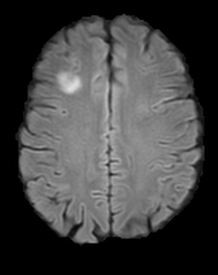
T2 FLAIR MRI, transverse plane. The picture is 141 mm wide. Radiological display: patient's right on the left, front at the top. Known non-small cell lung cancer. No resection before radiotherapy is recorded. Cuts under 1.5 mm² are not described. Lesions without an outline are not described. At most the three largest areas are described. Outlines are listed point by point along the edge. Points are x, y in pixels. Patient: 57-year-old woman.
- Edema of 19 × 14 mm surrounds a 7 × 6 mm lesion in the right frontal lobe. Extent of the bright signal: outline (62, 71) (68, 71) (79, 76) (82, 81) (82, 88) (72, 95) (64, 93) (55, 79) (56, 75), with a gap at outline (67, 76) (74, 76) (76, 79) (75, 82) (68, 83) (65, 80).